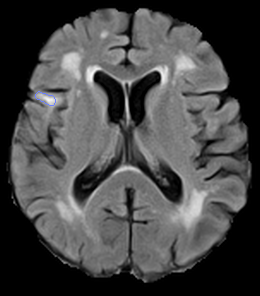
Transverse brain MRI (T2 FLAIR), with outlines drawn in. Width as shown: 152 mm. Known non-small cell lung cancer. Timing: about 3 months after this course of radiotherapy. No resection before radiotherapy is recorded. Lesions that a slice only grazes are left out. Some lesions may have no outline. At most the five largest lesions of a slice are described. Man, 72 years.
Blue: FLAIR-bright signal (edema or treatment change).